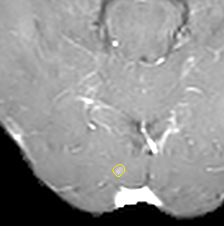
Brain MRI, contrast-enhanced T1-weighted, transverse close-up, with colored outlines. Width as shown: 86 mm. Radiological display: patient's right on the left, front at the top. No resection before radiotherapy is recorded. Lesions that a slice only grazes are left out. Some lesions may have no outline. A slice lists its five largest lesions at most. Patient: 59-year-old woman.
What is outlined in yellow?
A poorly enhancing lesion, 4 mm, lies near the tentorium on the right.